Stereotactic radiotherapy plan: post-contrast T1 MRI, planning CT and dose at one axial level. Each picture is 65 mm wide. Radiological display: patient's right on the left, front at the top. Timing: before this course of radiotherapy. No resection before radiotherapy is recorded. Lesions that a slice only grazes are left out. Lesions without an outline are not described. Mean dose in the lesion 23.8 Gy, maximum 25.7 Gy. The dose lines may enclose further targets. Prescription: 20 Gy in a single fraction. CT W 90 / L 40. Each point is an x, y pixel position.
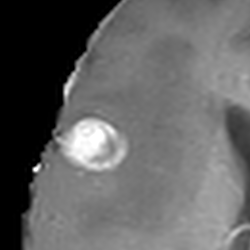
In the right frontal lobe there is a metastasis, 23 × 18 mm. Position: (92, 148).
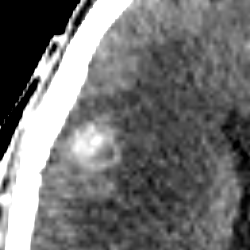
Planning CT at the same level.
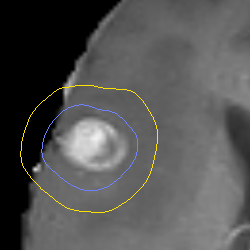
MRI with isodose lines: the blue line is the prescription dose and the yellow line half of it.
- The prescription line encloses all or nearly all of the lesion on this slice.
- The prescription dose covers 96% of the lesion's volume.
- The half-dose line encloses 36 × 34 mm on this slice.